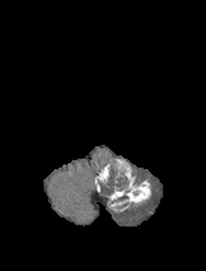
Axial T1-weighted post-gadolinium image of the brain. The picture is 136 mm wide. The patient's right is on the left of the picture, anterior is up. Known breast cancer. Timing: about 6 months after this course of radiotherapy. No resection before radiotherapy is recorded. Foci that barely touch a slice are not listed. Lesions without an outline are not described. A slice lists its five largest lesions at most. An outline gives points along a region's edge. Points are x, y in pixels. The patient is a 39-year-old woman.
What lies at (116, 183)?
An enhancing mass in the left cerebellar hemisphere measures 40 × 35 mm. It is partly non-enhancing, probably from necrosis.
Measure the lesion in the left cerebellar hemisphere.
About 40 × 35 mm.